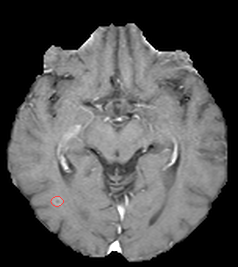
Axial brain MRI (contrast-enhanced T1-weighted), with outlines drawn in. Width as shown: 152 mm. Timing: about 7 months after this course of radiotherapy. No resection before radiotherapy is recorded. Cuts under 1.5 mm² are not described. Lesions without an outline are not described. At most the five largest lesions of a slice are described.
Red: tumor.
A poorly enhancing lesion, 8 × 6 mm, lies in the right temporo-occipital region.